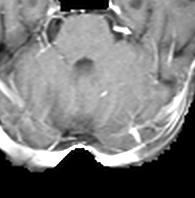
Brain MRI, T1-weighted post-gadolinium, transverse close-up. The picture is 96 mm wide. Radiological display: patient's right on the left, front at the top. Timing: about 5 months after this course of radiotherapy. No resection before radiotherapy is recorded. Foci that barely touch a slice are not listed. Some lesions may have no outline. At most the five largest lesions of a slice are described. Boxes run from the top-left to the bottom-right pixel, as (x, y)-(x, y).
{"lesion 1": "lesion in the left medial cerebellum, 5 × 4 mm, faint; box (99, 90)-(109, 98)"}